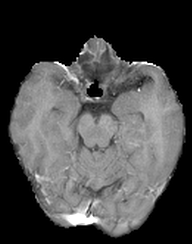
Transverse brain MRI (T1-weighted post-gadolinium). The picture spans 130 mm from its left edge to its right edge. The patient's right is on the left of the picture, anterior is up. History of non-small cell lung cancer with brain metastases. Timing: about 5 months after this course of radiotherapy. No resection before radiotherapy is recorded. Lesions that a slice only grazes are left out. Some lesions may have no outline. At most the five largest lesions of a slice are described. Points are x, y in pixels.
- A poorly enhancing lesion in the left cerebral hemisphere measures 11 × 8 mm. Position: (131, 142).